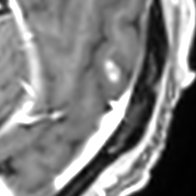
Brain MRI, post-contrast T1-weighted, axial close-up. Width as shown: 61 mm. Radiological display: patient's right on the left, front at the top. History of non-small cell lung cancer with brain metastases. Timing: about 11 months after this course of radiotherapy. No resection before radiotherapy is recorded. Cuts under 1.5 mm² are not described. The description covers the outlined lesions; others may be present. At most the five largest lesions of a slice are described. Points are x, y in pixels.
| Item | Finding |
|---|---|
| Lesion 1 | enhancing lesion in the left temporal lobe, 8 × 6 mm; (112, 70) |